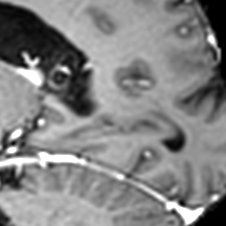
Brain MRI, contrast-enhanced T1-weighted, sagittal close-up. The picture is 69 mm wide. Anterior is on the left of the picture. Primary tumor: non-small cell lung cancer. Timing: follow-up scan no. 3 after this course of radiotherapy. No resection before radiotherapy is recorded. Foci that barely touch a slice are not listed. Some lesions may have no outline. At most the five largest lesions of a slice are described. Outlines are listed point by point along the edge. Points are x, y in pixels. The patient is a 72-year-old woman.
- In the left parieto-occipital region there is a largely non-enhancing lesion, 10 × 8 mm. Location in the picture: outline 128,64 150,72 154,77 152,86 124,87 123,81 126,77 124,67.